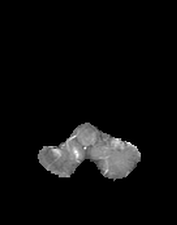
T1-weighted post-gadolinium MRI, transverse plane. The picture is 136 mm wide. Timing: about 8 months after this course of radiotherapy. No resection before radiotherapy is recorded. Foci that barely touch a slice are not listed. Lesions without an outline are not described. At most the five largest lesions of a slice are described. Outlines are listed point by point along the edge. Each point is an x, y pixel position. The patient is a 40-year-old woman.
An enhancing lesion, 8 × 5 mm, lies in the right medial cerebellum. Position: outline 74,148 78,150 80,155 78,158 74,156 72,151.